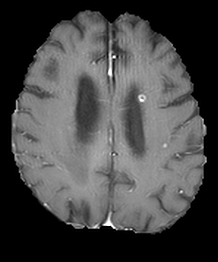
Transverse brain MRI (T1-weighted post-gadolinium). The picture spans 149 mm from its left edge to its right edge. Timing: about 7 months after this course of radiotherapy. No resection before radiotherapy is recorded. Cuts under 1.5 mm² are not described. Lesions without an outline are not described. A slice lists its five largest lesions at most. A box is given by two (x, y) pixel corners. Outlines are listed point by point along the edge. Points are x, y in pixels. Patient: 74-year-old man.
Two lesions are outlined on this slice. An enhancing metastasis, 6 × 6 mm, lies in the left frontal lobe. In the picture: outline (139, 94) (145, 94) (147, 96) (146, 100) (140, 101). A metastasis, 3 mm, lies in the left frontoparietal region. Location in the picture: box (163, 143)-(167, 147).